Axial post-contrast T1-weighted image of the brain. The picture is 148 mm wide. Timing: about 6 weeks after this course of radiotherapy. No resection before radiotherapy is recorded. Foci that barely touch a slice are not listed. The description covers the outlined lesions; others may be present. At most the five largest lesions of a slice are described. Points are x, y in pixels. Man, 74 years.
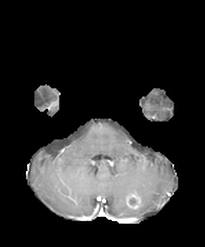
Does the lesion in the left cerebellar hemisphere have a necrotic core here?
Yes, a necrotic core is outlined in it.
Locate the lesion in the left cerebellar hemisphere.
(133, 200).